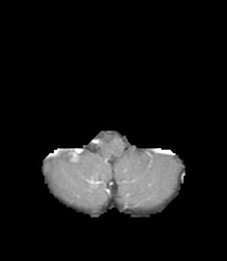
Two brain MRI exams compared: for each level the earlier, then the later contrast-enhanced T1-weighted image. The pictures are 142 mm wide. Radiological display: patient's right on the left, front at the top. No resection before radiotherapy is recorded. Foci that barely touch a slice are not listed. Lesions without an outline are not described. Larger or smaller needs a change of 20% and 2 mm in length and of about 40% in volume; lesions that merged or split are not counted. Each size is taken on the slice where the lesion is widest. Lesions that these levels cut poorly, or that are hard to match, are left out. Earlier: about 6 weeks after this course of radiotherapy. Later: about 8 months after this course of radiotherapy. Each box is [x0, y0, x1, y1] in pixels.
Level 1, earlier: lesion in the left cerebellar hemisphere, 6 mm, faint, box [145, 160, 153, 169].
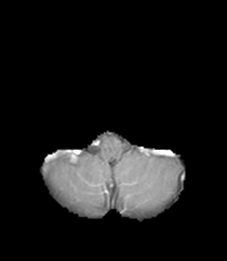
Level 1, later: the lesion in the left cerebellar hemisphere is no longer outlined (previously 6 mm).
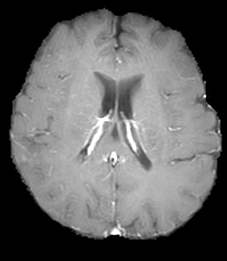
Level 2, earlier: lesion in the right parietal lobe, 4 mm, faint, box [21, 155, 26, 161].
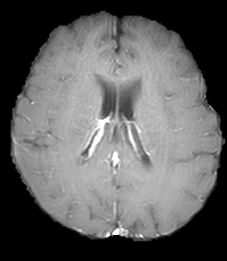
Level 2, later: the lesion in the right parietal lobe has no outline now; it measured 4 mm.
Among the lesions described: two no longer outlined.